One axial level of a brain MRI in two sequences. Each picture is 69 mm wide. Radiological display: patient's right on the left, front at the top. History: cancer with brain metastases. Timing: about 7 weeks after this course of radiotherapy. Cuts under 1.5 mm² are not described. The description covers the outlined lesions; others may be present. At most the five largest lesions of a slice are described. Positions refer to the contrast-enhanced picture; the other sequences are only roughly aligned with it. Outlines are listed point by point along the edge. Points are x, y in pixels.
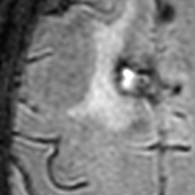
T2 FLAIR image.
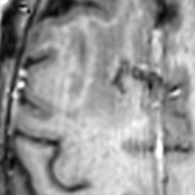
Post-contrast T1-weighted image.
{"lesion 1": "faint lesion in the right frontal lobe, 28 × 22 mm, edema 53 × 35 mm; outline (121, 38) (148, 50) (159, 65) (158, 98) (136, 119) (117, 115) (97, 91) (97, 65)"}